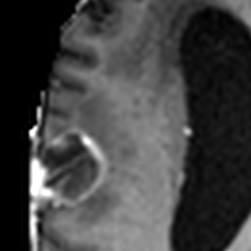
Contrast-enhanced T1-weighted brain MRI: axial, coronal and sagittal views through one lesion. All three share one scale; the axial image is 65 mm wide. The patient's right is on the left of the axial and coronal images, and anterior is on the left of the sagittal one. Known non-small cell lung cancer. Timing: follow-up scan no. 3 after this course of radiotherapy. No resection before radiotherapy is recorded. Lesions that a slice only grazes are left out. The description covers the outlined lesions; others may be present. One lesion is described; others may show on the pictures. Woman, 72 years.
Axial: 21 × 18 mm.
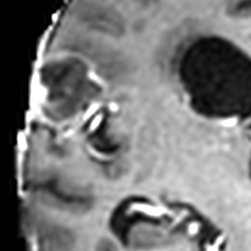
Coronal: 22 × 20 mm.
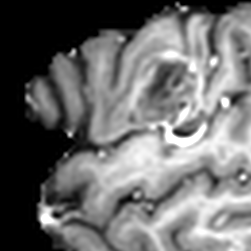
Sagittal: 23 × 19 mm.
Findings: The images show a centrally necrotic metastasis in the right frontoparietal region. It measures 21 × 18 mm in the axial plane and 19 mm in total height, with a volume of 3.7 mL. The non-enhancing core makes up 36% of its volume.